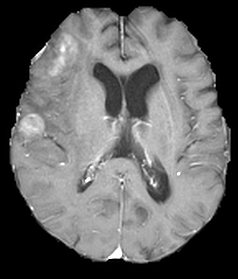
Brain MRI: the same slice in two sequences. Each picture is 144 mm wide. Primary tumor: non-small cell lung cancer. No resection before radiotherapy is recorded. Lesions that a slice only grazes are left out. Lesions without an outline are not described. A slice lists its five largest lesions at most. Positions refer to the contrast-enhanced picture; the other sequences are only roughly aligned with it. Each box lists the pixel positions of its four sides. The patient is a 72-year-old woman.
T1-weighted post-gadolinium image.
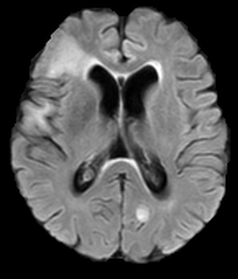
T2 FLAIR image.
- A metastasis, 17 × 15 mm, lies in the right frontoparietal region. T2/FLAIR-bright signal of 13 × 7 mm, in keeping with edema, is outlined beside it. Location in the picture: box left=19, top=112, right=46, bottom=137.
- A faint lesion, 33 × 21 mm, lies in the right frontal lobe. T2/FLAIR-bright signal of 29 × 18 mm, in keeping with edema, is outlined beside it. Location in the picture: box left=31, top=31, right=77, bottom=76.
- In the left parieto-occipital region there is a lesion, 11 × 10 mm. There is no edema around it at this level. In the picture: box left=133, top=206, right=150, bottom=222.